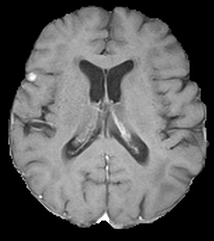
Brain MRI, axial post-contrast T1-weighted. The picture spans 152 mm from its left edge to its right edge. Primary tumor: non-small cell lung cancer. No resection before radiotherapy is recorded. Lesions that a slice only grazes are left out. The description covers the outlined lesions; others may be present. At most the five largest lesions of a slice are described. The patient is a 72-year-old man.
- An enhancing metastasis in the right frontal lobe measures 8 × 7 mm.